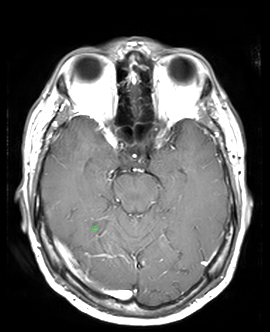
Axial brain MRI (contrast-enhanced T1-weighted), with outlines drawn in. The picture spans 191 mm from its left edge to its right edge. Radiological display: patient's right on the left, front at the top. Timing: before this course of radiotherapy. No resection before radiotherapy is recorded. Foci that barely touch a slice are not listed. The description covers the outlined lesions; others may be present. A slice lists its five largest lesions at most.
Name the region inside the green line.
A faint lesion, 4 mm, lies in the right cerebral hemisphere.